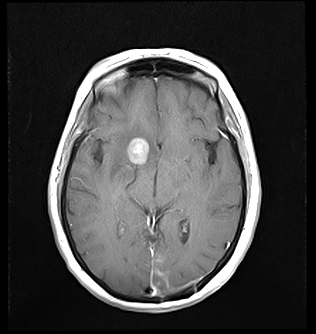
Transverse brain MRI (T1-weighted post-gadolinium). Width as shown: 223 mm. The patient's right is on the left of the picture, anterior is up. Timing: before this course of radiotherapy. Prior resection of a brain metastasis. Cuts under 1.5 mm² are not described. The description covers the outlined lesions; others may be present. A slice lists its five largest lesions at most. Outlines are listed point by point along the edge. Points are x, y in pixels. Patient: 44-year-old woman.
Findings: An enhancing mass, 20 × 18 mm, lies in the right cerebral hemisphere. Location in the picture: outline 134,137 142,137 150,144 149,157 142,165 131,164 126,156 126,146.
Impression: Enhancing lesion in the right cerebral hemisphere.